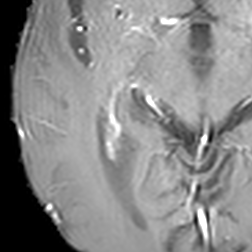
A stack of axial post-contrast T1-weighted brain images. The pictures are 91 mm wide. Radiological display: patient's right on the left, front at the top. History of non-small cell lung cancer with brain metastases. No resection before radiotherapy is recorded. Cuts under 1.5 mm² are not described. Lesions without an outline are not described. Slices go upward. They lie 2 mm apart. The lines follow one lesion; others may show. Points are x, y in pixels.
Slice 1: the lesion has no outline here.
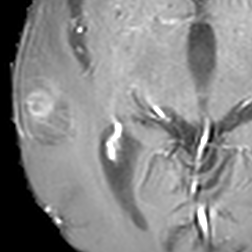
Slice 2: 12 × 12 mm, (38, 103).
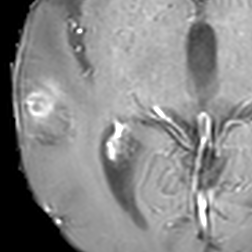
Slice 3: 11 × 11 mm, with a necrotic core, (41, 104).
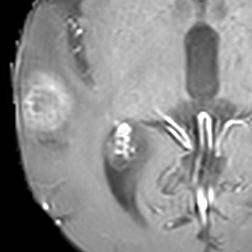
Slice 4: 22 × 20 mm, (46, 107).
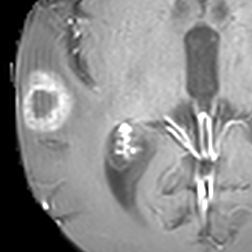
Slice 5: 24 × 20 mm, with a necrotic core, (46, 103).
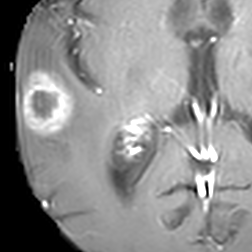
Slice 6: 26 × 21 mm, with a necrotic core, (45, 103).
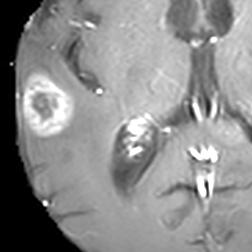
Slice 7: 24 × 19 mm, with a necrotic core, (48, 108).
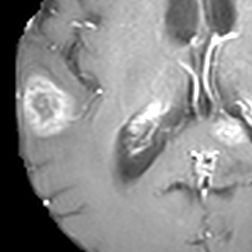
Slice 8: 24 × 20 mm, with a necrotic core, (48, 109).
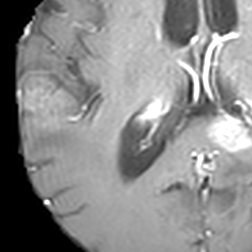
Slice 9: 22 × 18 mm, faint, (50, 103).
- The images show an enhancing mass in the right temporal lobe.
- Overall size: 26 × 21 mm axially, 16 mm craniocaudally; volume 4.0 mL.
- The non-enhancing core makes up 11% of its volume.